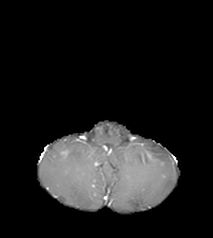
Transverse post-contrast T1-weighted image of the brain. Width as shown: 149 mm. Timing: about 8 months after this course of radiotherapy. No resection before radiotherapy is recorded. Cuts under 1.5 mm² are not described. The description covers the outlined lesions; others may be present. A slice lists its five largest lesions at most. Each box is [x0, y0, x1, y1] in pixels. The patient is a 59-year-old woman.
In the right cerebellar hemisphere there is a lesion, 6 × 5 mm. Its enhancement is faint at this level. Location in the picture: box [61, 150, 69, 158].